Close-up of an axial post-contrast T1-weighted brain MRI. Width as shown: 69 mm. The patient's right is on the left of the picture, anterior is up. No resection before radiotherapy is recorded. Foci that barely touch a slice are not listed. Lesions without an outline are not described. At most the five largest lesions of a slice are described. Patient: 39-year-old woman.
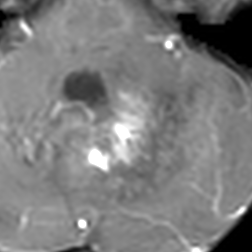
There is an enhancing metastasis in the left cerebellar hemisphere, measuring 30 × 27 mm.